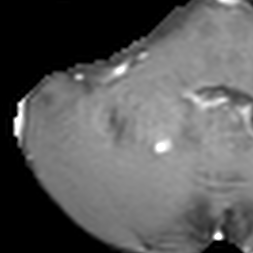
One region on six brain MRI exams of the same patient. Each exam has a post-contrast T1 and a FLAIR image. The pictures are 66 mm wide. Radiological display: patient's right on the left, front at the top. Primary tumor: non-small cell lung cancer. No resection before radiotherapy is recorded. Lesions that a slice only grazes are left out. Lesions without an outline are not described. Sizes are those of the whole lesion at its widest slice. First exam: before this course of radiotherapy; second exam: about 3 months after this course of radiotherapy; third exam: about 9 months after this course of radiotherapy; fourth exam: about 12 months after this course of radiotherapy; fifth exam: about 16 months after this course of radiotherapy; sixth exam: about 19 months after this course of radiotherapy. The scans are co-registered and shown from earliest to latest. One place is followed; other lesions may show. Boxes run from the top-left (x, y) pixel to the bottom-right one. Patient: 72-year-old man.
First exam: 6 × 5 mm, 0.14 mL, box (151, 133) to (173, 152).
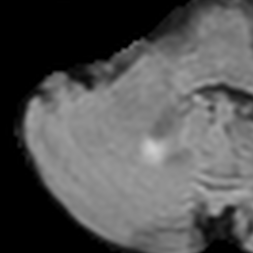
First exam, FLAIR: edema 8 × 7 mm at this level, 0.33 mL in all.
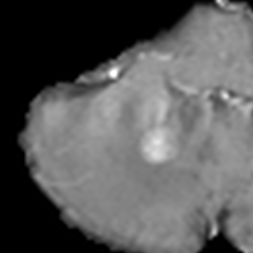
Second exam: 13 × 11 mm, 1.0 mL, box (136, 125) to (179, 167).
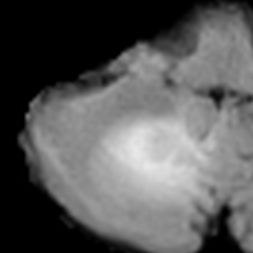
Second exam, FLAIR: edema 30 × 24 mm at this level, 9.0 mL in all.
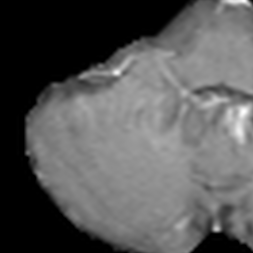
Third exam: no lesion outlined at this place.
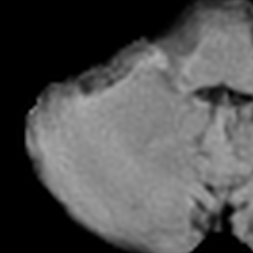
Third exam, FLAIR image.
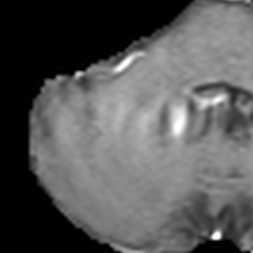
Fourth exam: no lesion outlined at this place.
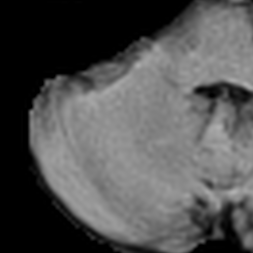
Fourth exam, FLAIR image.
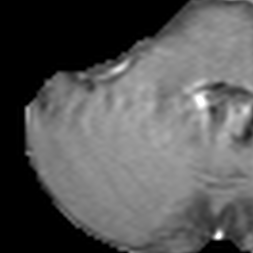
Fifth exam: no lesion outlined at this place.
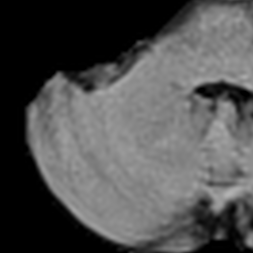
Fifth exam, FLAIR image.
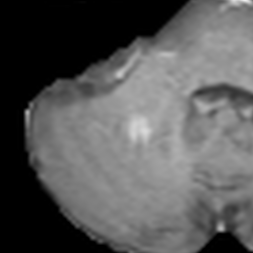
Sixth exam: no lesion outlined at this place.
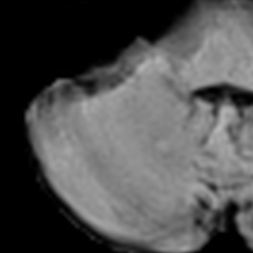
Sixth exam, FLAIR image.
Findings: Target: a lesion in the right cerebellar hemisphere. On the second exam, it is larger: 13 mm, previously 6 mm (volume 0.14 to 1.0 mL). On the third exam, it is no longer outlined (previously 13 mm). On the fourth exam, it still has no outline. On the fifth exam, it still has no outline. On the sixth exam, it still has no outline.
Impression: Lesion in the right cerebellar hemisphere: no longer outlined.